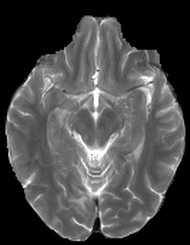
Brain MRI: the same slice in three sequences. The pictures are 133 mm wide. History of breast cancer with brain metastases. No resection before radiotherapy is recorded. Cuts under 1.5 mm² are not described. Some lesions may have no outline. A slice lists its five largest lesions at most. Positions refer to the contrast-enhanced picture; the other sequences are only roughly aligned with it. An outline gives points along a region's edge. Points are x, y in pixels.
T2-weighted image.
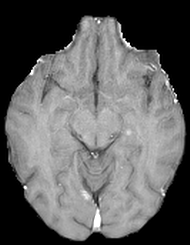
Post-contrast T1-weighted image.
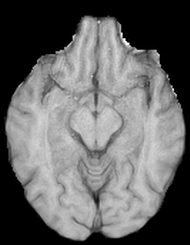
Unenhanced T1-weighted image.
Findings: Two lesions are outlined on this slice. There is an enhancing metastasis near the tentorium on the right, measuring 9 × 6 mm. T2/FLAIR-bright signal around it, in keeping with edema, spans 16 × 11 mm. In the picture: outline 81,190 86,190 91,195 91,199 90,200 83,199 80,194. There is a poorly enhancing lesion in the left cerebral hemisphere, measuring 6 × 4 mm. Position: outline 126,128 131,131 131,136 125,134.
Impression: Multiple brain metastases.